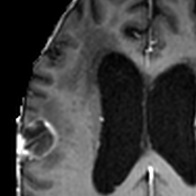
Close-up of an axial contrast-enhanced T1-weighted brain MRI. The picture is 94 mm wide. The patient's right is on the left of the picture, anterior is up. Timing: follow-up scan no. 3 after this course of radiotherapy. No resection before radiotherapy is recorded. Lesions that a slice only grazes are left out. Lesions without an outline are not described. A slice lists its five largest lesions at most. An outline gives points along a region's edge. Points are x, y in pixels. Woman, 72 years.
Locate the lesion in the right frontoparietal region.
Outline (38, 117) (53, 124) (60, 140) (54, 152) (32, 161) (17, 153) (17, 133).
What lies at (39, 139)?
In the right frontoparietal region there is a centrally necrotic metastasis, 22 × 18 mm. It enhances as a rim around a necrotic center.
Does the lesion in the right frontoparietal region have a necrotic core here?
Yes, a necrotic core is outlined in it.